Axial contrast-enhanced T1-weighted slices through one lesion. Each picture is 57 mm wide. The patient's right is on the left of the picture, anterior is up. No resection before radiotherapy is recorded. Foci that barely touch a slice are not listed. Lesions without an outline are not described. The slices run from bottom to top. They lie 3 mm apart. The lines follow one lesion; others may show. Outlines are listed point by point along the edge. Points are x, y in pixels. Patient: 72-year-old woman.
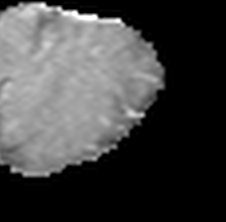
Slice 1: the lesion has no outline here.
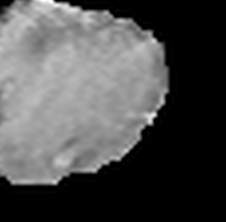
Slice 2: 7 × 6 mm, faint, outline 60,149 76,149 79,153 66,172 54,167 54,155.
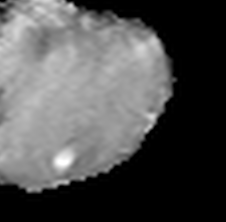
Slice 3: 8 × 6 mm, outline 68,145 74,147 77,161 73,168 57,173 54,171 54,155.
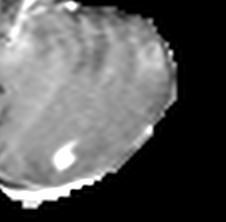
Slice 4: 9 × 7 mm, outline 68,141 76,142 73,148 78,156 76,162 63,171 52,169 50,151.
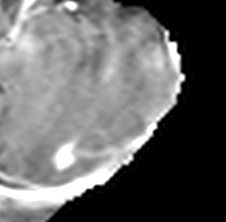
Slice 5: 7 × 5 mm, outline 64,145 72,146 74,163 68,169 60,169 54,163 54,155.
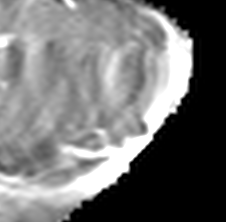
Slice 6: 7 × 6 mm, outline 59,144 75,147 72,170 57,168.
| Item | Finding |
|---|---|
| Lesion | enhancing metastasis in the left cerebellar hemisphere |
| Size | 9 × 7 mm axial, 13 mm high, 0.39 mL |